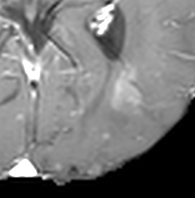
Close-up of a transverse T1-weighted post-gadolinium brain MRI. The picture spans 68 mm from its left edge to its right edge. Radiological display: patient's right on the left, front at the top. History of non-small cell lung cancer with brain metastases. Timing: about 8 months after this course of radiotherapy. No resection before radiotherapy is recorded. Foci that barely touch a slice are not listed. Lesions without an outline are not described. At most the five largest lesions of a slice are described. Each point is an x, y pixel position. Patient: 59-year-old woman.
- There is a faint lesion at the surface of the left occipital region, measuring 5 × 5 mm. Position: (93, 169).
- An enhancing mass, 15 × 5 mm, lies in the left cerebral hemisphere. Location in the picture: (127, 71).